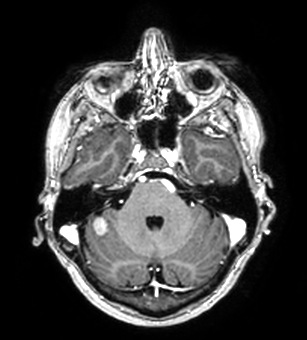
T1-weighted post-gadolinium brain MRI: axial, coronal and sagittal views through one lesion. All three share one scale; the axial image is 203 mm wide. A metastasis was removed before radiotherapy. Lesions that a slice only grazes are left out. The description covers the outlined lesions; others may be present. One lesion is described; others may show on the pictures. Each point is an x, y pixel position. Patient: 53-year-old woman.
Axial: 14 × 12 mm, (100, 226).
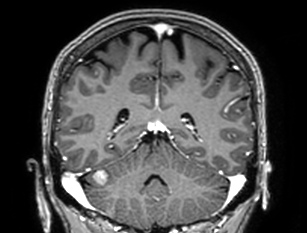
Coronal: 12 × 12 mm, (100, 177).
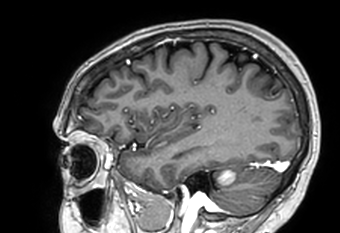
Sagittal: 14 × 11 mm, (227, 177).
{"lesion": "enhancing tissue at the site of surgery in the right cerebellar hemisphere", "size": "14 × 12 mm axial, 11 mm high, 0.76 mL"}